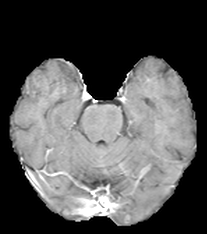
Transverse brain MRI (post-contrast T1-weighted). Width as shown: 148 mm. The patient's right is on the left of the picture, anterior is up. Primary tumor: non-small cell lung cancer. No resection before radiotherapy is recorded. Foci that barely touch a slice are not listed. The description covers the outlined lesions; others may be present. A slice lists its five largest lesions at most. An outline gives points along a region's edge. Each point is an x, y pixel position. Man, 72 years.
Findings: There is a lesion in the left occipital lobe, measuring 6 × 5 mm. It barely stands out from the surrounding brain here. In the picture: outline (127, 215) (130, 216) (131, 220) (129, 223) (125, 223) (124, 219).
Impression: Faint lesion in the left occipital lobe.